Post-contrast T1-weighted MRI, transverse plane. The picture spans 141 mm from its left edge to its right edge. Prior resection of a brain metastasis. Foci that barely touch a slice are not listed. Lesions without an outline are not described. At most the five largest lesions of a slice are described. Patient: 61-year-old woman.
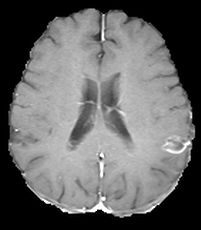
- There is enhancing tissue at the operated site in the left temporoparietal region, measuring 22 × 17 mm.